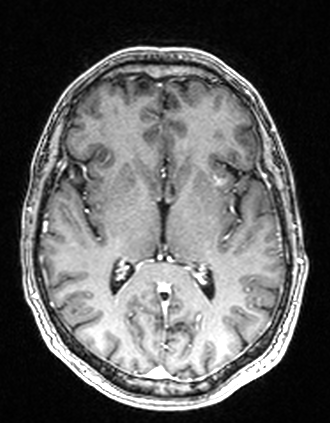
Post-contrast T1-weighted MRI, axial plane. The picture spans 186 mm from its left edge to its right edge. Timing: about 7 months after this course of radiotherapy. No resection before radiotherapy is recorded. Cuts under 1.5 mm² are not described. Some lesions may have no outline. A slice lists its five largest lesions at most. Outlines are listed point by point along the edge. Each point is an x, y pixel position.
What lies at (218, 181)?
There is a metastatic lesion in the left subinsular region, measuring 10 × 6 mm.
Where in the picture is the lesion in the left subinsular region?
Outline 214,175 219,178 228,178 230,181 223,186 217,186 215,184.
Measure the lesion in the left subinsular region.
About 10 × 6 mm.